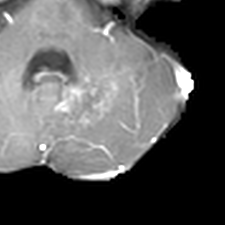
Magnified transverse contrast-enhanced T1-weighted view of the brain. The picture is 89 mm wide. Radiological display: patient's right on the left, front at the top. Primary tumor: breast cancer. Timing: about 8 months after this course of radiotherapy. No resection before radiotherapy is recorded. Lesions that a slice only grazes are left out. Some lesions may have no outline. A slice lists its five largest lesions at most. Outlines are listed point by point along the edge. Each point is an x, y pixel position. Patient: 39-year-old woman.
In the left cerebellar hemisphere there is a poorly enhancing lesion, 26 × 18 mm. Position: outline 85,78 115,83 113,109 97,123 68,123 55,107 65,88.